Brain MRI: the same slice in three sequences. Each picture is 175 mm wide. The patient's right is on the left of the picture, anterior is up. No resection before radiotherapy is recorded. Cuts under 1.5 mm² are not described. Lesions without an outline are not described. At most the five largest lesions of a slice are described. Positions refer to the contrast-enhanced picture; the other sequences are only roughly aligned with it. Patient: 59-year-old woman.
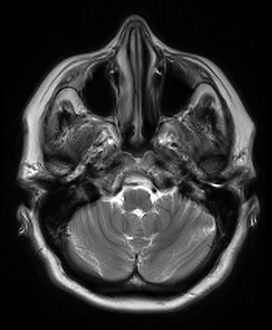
T2-weighted image.
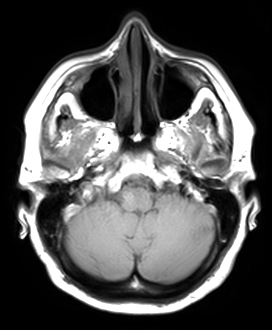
Pre-contrast T1-weighted image.
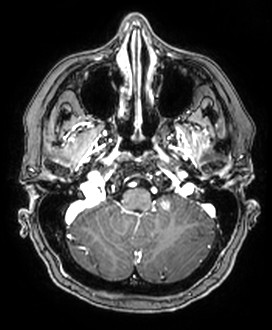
Post-contrast T1-weighted image.
Findings: There is a metastasis at the surface of the left cerebellar hemisphere, measuring 9 × 8 mm.
Impression: Enhancing nodule at the surface of the left cerebellar hemisphere.